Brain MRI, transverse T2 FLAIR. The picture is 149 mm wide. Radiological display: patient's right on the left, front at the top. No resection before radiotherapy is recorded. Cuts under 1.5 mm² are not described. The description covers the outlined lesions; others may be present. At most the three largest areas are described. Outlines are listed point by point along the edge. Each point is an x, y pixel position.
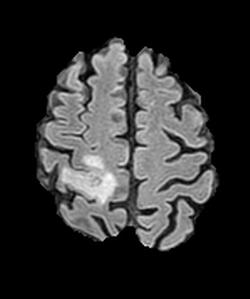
Edema of 34 × 18 mm surrounds a 13 × 12 mm lesion in the right frontoparietal region. Extent of the bright signal: outline (64, 169) (77, 171) (80, 174) (87, 176) (85, 185) (88, 189) (96, 189) (99, 187) (108, 174) (113, 174) (116, 177) (117, 186) (110, 195) (109, 199) (105, 203) (101, 203) (86, 193) (63, 182) (62, 171). A further patch of bright signal, 14 × 8 mm, borders the same lesion. Extent of the bright signal: outline (86, 154) (99, 156) (103, 160) (104, 167) (102, 169) (95, 169) (92, 166) (86, 165) (83, 162) (83, 157).